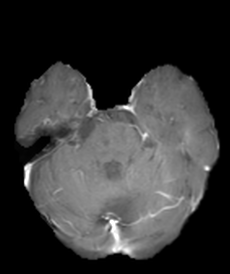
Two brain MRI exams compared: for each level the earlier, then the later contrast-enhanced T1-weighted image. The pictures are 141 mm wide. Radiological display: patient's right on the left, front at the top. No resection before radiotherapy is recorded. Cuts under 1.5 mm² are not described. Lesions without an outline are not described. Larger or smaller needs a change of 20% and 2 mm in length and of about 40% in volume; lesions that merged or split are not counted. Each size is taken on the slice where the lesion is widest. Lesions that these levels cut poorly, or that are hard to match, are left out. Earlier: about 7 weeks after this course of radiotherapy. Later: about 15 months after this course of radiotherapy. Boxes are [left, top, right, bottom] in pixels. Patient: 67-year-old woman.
Level 1, earlier: lesion on both sides of the midline, 42 mm, faint, box [95, 178, 159, 218].
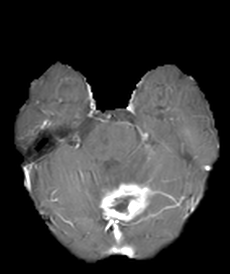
Level 1, later: the lesion on both sides of the midline measures 42 mm against 42 mm before (volume 6.9 to 9.9 mL), box [99, 182, 151, 223].
Outlined metastases on the whole exam: one earlier, one now. Their volume is 9.9 mL, previously 6.9 mL.